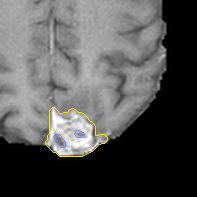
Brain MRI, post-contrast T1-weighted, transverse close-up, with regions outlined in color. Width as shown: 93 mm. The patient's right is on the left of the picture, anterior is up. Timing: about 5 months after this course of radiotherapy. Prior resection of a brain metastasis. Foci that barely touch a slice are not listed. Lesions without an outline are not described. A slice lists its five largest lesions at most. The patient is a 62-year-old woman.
Yellow: tumor; blue: non-enhancing core.
Findings: Enhancing tissue at the operated site in the left parieto-occipital region measures 30 × 23 mm. Its center does not enhance.